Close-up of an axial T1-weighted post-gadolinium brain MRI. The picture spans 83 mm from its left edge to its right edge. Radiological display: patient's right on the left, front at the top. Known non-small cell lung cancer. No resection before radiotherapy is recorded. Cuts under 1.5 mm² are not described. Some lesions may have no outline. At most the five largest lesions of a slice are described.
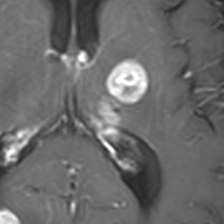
{"lesion 1": "metastatic lesion in the right parieto-occipital region, 9 × 7 mm in the part shown", "lesion 2": "metastatic lesion in the left deep gray matter, 18 × 18 mm, small non-enhancing parts"}